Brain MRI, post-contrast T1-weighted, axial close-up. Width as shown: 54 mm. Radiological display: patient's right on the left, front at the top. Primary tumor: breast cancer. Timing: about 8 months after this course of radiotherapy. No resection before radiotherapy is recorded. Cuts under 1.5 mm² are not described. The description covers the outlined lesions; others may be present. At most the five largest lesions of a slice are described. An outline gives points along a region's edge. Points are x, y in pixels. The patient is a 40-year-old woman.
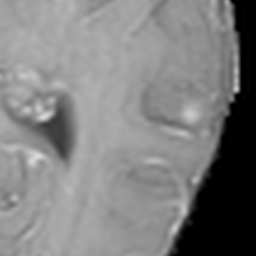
In the left temporal lobe there is a poorly enhancing lesion, 5 × 5 mm. In the picture: outline (190, 102) (199, 102) (207, 109) (199, 126) (190, 126) (183, 120) (183, 108).